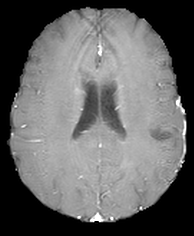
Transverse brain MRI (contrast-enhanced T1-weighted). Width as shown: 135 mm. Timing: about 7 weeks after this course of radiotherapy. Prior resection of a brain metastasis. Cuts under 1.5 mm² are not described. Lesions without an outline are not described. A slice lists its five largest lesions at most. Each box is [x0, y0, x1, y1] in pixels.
- Outlined tissue at the site of surgery, 16 × 12 mm, lies in the left parietal lobe. Its enhancement is faint at this level. In the picture: box [150, 127, 172, 143].